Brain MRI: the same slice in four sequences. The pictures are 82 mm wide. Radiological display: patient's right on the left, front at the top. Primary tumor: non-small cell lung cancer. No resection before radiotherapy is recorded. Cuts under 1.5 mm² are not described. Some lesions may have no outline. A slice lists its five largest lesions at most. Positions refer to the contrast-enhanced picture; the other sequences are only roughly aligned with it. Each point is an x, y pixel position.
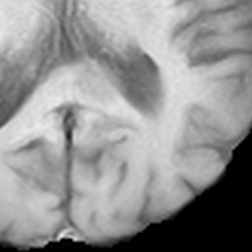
Unenhanced T1-weighted image.
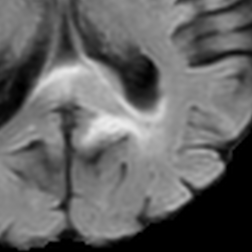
FLAIR image.
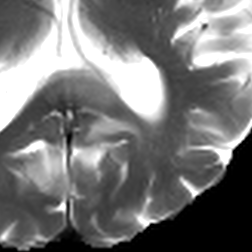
T2-weighted image.
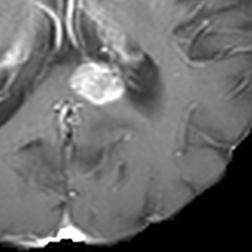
Post-contrast T1-weighted image.
There is an enhancing metastasis in the left cerebral hemisphere, measuring 20 × 15 mm. It is partly non-enhancing, probably from necrosis. Edema of 6 × 4 mm is outlined next to it on this slice. In the picture: (101, 83).